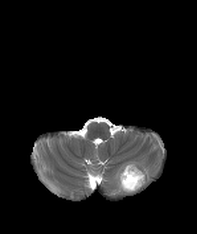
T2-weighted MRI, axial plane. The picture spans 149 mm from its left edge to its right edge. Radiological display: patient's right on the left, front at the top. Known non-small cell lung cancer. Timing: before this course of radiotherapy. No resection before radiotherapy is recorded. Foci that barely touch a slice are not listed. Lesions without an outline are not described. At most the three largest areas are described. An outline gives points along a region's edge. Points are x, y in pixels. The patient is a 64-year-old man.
Bright signal of 31 × 19 mm, edema or treatment change, borders a 28 × 26 mm lesion in the left cerebellar hemisphere. Extent of the bright signal: outline 128,155 130,157 126,159 127,160 131,159 139,155 148,156 148,159 150,163 153,164 158,169 155,176 151,179 149,182 148,173 146,169 138,162 134,160 118,161 122,156. A further patch of bright signal, 24 × 13 mm, borders the same lesion. Extent of the bright signal: outline 121,164 117,171 117,185 123,193 121,195 117,195 106,183 108,175 116,166.